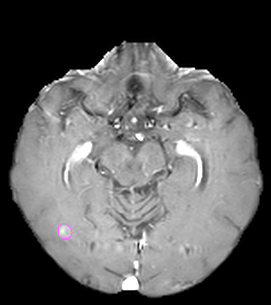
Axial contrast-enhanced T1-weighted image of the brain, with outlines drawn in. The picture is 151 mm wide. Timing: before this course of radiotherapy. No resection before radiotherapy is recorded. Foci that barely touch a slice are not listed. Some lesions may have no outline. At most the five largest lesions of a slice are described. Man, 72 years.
Magenta: tumor.
Findings: A poorly enhancing lesion in the right temporo-occipital region measures 9 × 8 mm.